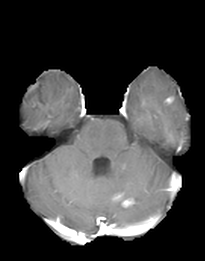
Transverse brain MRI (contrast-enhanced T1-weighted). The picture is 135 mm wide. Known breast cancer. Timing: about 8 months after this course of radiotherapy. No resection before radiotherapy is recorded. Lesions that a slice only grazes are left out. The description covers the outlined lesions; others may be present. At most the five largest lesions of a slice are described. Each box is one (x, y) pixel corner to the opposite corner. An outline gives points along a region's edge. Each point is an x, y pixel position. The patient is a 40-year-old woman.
In the left cerebellar hemisphere there is an enhancing nodule, 8 × 5 mm. In the picture: outline 116,194 124,194 120,201 113,201 113,197. There is a metastasis in the left cerebellar hemisphere, measuring 10 × 7 mm. In the picture: outline 128,198 134,198 136,204 131,208 124,208 122,204. A poorly enhancing lesion, 3 mm, lies in the left cerebellar hemisphere. In the picture: box (122, 165) to (126, 169). An enhancing metastasis, 9 × 7 mm, lies in the left temporal lobe. Location in the picture: outline 169,95 175,96 176,100 174,103 172,103 169,106 165,106 163,103 163,99.